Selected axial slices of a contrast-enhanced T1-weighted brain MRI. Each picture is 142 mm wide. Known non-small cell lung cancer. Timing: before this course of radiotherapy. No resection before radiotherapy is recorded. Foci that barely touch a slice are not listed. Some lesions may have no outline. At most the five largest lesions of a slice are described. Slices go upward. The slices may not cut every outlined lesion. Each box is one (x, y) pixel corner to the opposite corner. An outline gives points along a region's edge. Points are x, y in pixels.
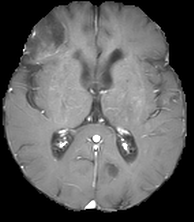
Slice 1: Poorly enhancing lesion in the right frontal lobe, 44 × 27 mm, outline 50,11 57,12 67,26 68,42 55,56 25,64 22,59 26,42 34,26; lesion in the left parieto-occipital region, 13 × 11 mm, outline 112,163 119,167 120,173 117,179 109,180 106,174 106,167.
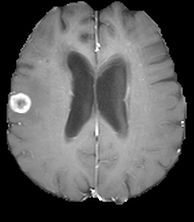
Slice 2: Enhancing lesion in the right frontoparietal region, 18 × 16 mm, outline 18,92 31,98 31,109 27,113 13,112 8,108 8,98.
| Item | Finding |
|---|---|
| Metastases | 3, total 18 mL |
| Largest by volume | 44 × 27 mm in the right frontal lobe |